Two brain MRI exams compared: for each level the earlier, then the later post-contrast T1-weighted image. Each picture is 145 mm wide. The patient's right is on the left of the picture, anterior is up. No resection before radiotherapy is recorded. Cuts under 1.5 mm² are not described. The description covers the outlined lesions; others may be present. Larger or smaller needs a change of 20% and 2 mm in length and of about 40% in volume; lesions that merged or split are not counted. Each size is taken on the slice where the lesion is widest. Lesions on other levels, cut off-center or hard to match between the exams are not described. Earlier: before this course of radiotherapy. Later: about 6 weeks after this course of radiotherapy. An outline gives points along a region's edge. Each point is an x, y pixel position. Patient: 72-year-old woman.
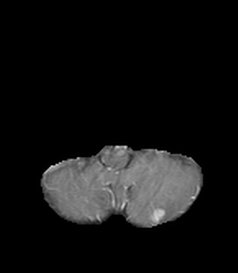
Level 1, earlier: lesion in the left cerebellar hemisphere, 13 mm, outline 156,208 164,209 166,213 164,219 158,223 153,223 150,215.
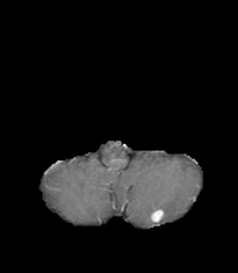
Level 1, later: the lesion in the left cerebellar hemisphere measures 10 mm, previously 13 mm (volume 0.77 to 0.59 mL), outline 157,208 164,210 165,217 158,223 153,223 150,219 150,215.
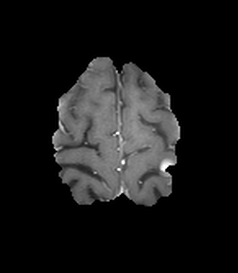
Level 2, earlier: lesion in the left frontoparietal region, 12 mm, outline 162,159 172,159 174,164 166,170 166,171 170,173 170,177 162,175 160,172 160,162.
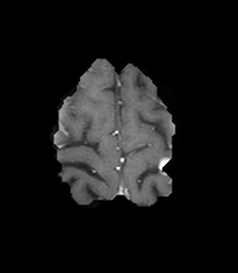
Level 2, later: the lesion in the left frontoparietal region measures about the same, 12 mm, outline 164,157 170,157 170,161 162,169 162,170 166,175 160,175 159,174 159,164 160,160.
Outlined metastases on the whole exam: two earlier, two now. Their volume is 0.86 mL, previously 1.1 mL. Among the lesions described: one stable.